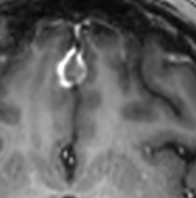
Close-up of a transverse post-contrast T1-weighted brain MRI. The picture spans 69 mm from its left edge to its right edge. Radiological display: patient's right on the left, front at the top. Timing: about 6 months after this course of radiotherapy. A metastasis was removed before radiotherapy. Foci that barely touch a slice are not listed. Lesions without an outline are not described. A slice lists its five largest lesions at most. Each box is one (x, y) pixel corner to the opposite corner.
- There is an enhancing lesion in the paramedian frontal region, measuring 16 × 12 mm. Its center does not enhance, in keeping with necrosis. Position: box (55, 47) to (87, 90).